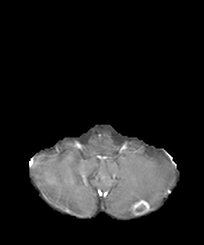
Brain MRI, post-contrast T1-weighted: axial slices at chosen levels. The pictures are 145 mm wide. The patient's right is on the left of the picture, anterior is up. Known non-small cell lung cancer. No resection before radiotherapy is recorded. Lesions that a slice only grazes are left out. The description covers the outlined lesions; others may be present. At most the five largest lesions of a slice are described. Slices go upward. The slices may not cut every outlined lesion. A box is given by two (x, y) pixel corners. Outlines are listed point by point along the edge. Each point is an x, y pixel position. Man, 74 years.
Slice 1: Metastatic lesion in the left cerebellar hemisphere, 13 × 10 mm.
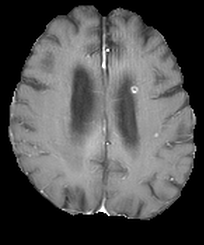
Slice 2: Enhancing nodule in the left frontal lobe, 7 × 6 mm; faint lesion in the left frontoparietal region, 4 mm, box (154, 133)-(159, 137).
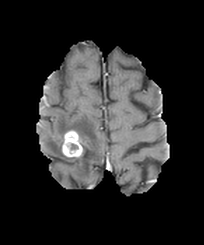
Slice 3: Enhancing mass in the right frontoparietal region, 21 × 16 mm.
- The exam shows four outlined metastases, 3.9 mL in all.
- The largest by volume lies in the right frontoparietal region and measures 21 × 16 mm.
- Three lie above the tentorium and one below it.